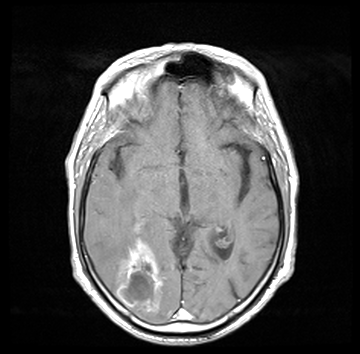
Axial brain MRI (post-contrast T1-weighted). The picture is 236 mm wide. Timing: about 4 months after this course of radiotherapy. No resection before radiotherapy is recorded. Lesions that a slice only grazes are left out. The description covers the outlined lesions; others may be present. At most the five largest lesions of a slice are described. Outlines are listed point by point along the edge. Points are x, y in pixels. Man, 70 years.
A metastasis in the right cerebral hemisphere measures 52 × 34 mm. Its center does not enhance, in keeping with necrosis. In the picture: outline (137, 236) (152, 248) (164, 283) (156, 314) (130, 309) (114, 295) (118, 264) (127, 256) (127, 248).